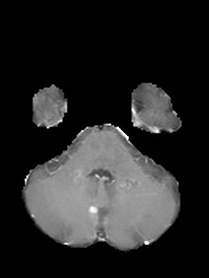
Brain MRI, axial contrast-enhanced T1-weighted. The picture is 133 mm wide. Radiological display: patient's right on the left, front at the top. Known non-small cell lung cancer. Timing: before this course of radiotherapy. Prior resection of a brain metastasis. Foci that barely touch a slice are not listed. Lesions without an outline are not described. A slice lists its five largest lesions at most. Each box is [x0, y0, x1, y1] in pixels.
Findings: There is an enhancing metastasis in the right medial cerebellum, measuring 6 × 6 mm. Position: box [89, 205, 98, 213].
Impression: Enhancing metastasis in the right medial cerebellum.